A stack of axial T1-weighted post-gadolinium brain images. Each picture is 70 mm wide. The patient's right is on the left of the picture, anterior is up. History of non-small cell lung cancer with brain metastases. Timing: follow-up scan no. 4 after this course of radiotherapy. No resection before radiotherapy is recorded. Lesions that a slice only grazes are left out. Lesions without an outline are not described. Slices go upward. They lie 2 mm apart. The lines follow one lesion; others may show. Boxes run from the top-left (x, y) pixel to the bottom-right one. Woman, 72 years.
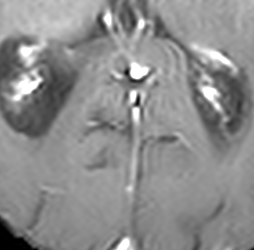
Slice 1: the lesion has no outline here.
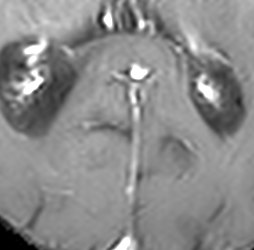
Slice 2: 15 × 9 mm, faint, box (161, 136) to (202, 183).
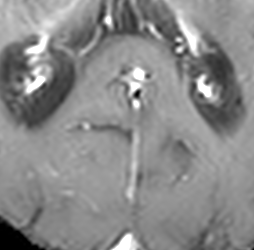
Slice 3: 11 × 10 mm, faint, box (165, 139) to (202, 179).
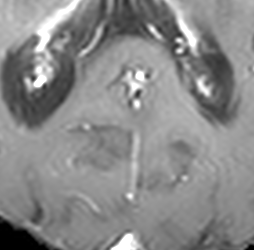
Slice 4: 14 × 8 mm, faint, box (168, 139) to (198, 189).
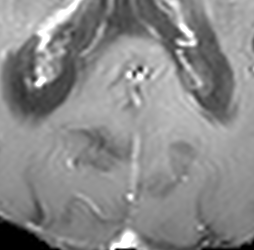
Slice 5: 12 × 8 mm, faint, box (168, 139) to (198, 182).
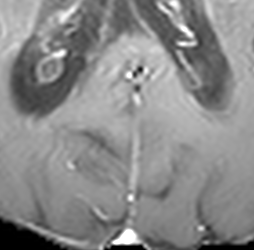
Slice 6: 9 × 5 mm, faint, box (172, 143) to (194, 175).
- There is a lesion in the left parieto-occipital region.
- Overall size: 15 × 9 mm axially, 10 mm craniocaudally; volume 0.71 mL.